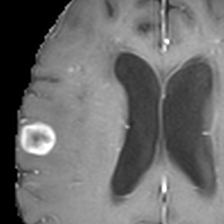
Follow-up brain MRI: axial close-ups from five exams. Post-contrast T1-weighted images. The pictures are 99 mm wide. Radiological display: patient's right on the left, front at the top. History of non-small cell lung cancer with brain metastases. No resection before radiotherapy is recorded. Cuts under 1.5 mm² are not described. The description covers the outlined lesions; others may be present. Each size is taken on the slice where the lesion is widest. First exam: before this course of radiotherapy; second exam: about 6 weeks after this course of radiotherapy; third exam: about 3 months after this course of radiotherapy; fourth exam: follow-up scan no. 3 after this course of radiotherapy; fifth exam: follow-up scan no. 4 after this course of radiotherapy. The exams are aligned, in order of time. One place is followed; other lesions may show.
First exam: 18 × 16 mm, 2.8 mL.
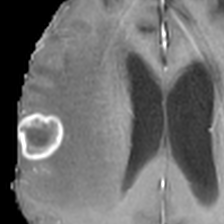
Second exam: 25 × 20 mm, 7.3 mL.
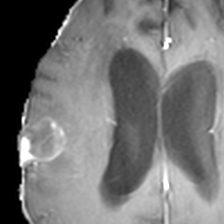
Third exam: 24 × 20 mm, 4.8 mL, faint.
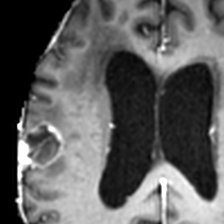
Fourth exam: 22 × 19 mm, 3.7 mL.
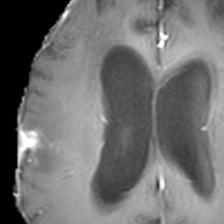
Fifth exam: 12 × 10 mm, 0.82 mL.
Findings: Target: a metastasis in the right frontoparietal region. On the second exam, it increased from 18 to 25 mm (volume 2.8 to 7.3 mL). On the third exam, it measures 24 mm, previously 25 mm (volume 7.3 to 4.8 mL). On the fourth exam, it measures 22 mm, previously 24 mm (volume 4.8 to 3.7 mL). On the fifth exam, it is smaller: 12 mm, previously 22 mm (volume 3.7 to 0.82 mL).
Impression: Smaller lesion in the right frontoparietal region.